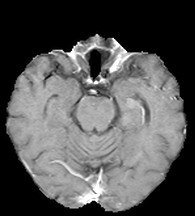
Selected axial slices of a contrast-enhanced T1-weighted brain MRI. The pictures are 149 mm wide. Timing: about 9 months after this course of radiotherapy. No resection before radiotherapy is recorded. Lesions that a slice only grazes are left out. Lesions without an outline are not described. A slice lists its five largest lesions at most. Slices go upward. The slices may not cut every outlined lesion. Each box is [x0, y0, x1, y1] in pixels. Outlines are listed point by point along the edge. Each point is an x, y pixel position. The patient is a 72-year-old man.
Slice 1: Faint lesion in the left occipital lobe, 7 × 6 mm, (118, 203).
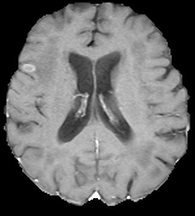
Slice 2: Metastasis in the right frontal lobe, 11 × 8 mm.
Findings: The exam shows two outlined metastases, 0.74 mL in all. The largest by volume, 11 × 8 mm, is in the right frontal lobe.
Impression: Multiple brain metastases.